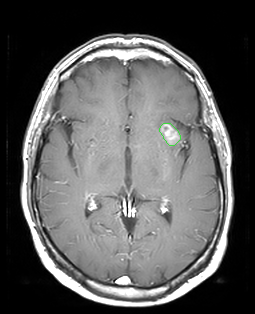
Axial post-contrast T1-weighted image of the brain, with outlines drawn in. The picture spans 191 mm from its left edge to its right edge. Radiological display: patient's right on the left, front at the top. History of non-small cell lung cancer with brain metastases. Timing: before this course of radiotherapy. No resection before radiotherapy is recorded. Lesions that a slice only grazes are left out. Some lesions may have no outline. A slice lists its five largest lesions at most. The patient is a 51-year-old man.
Green: tumor.
Findings: A metastatic lesion in the left subinsular region measures 18 × 12 mm.